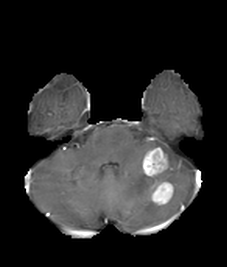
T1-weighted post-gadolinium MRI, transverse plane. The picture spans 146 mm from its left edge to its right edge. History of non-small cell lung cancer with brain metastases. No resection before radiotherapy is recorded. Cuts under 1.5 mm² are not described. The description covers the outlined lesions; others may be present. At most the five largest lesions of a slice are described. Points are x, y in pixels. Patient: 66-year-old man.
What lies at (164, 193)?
A metastatic lesion in the left cerebellar hemisphere measures 18 × 14 mm.